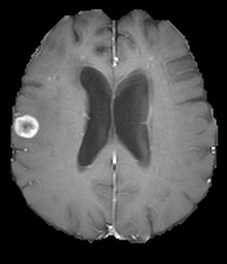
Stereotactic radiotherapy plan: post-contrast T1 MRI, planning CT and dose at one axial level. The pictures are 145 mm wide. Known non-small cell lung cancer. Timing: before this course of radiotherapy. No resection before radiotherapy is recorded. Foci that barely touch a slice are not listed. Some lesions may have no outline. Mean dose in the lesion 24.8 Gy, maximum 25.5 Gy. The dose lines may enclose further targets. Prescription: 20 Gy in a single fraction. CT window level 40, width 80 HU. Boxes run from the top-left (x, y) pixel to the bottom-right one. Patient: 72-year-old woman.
In the right frontoparietal region there is an enhancing lesion, 17 × 16 mm. It has a non-enhancing center. Position: box (14, 114) to (39, 138).
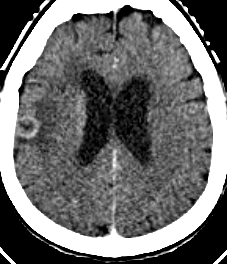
Planning CT at the same level.
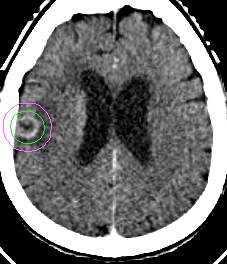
CT with isodose lines: the green line is the prescription dose and the magenta line half of it.
- The prescription line encloses all or nearly all of the lesion on this slice.
- The prescription dose covers 100% of the lesion's volume.
- The half-dose line encloses 32 × 31 mm on this slice.